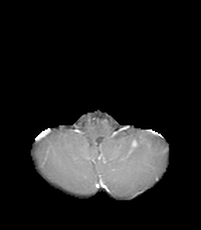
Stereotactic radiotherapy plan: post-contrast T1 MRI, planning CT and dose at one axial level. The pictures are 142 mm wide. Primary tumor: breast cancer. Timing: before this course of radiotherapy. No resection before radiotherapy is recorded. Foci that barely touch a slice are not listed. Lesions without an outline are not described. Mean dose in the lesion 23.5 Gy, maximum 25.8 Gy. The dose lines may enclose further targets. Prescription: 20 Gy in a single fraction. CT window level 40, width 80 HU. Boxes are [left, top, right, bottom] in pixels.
There is a metastasis in the left cerebellar hemisphere, measuring 11 × 6 mm. In the picture: box [128, 140, 138, 155].
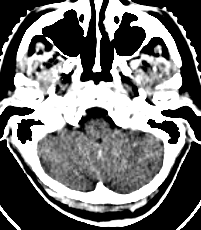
Planning CT at the same level.
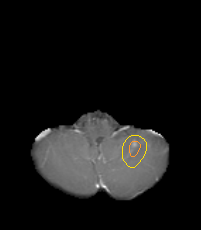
MRI with isodose lines: the orange line is the prescription dose and the yellow line half of it.
{"prescription line": "encloses all or nearly all of the lesion on this slice", "covered by the prescription dose": "91% of the volume", "half-dose region": "23 × 16 mm"}